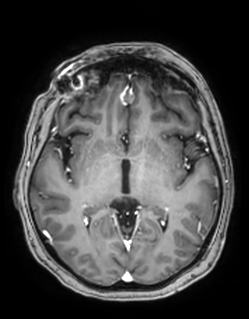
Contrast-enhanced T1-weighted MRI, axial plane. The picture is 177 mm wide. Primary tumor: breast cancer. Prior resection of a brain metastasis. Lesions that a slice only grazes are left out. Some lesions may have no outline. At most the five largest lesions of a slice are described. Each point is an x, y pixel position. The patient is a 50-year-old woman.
- In the paramedian frontal region there is a metastatic lesion, 16 × 12 mm. Its center does not enhance, in keeping with necrosis. Location in the picture: (126, 97).